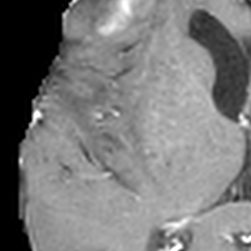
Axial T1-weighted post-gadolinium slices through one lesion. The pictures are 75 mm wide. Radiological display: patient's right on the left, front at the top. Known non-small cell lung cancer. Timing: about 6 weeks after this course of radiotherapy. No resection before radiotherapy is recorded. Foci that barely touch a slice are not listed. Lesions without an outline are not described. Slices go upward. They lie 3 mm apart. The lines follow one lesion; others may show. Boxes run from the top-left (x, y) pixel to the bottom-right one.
Slice 1: the lesion has no outline here.
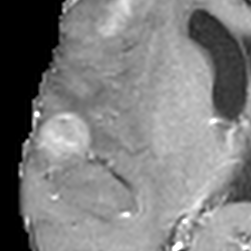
Slice 2: 17 × 15 mm, box (39, 109) to (93, 159).
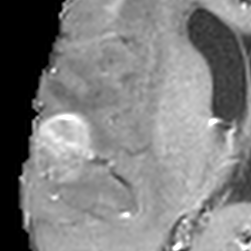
Slice 3: 22 × 20 mm, box (35, 112) to (95, 183).
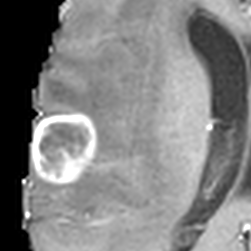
Slice 4: 25 × 20 mm, with a necrotic core, box (29, 112) to (99, 186).
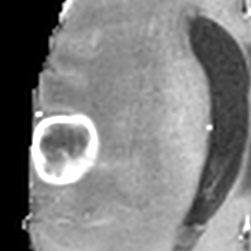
Slice 5: 24 × 21 mm, with a necrotic core, box (32, 115) to (99, 186).
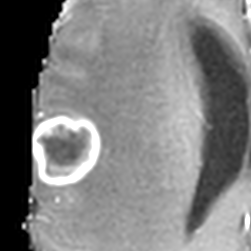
Slice 6: 24 × 21 mm, with a necrotic core, box (32, 114) to (99, 186).
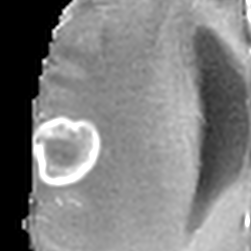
Slice 7: 23 × 21 mm, with a necrotic core, box (32, 115) to (99, 189).
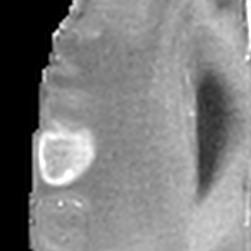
Slice 8: 20 × 18 mm, with a necrotic core, box (37, 122) to (96, 186).
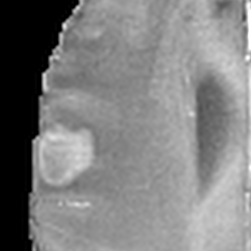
Slice 9: 20 × 18 mm, with a necrotic core, box (35, 126) to (93, 186).
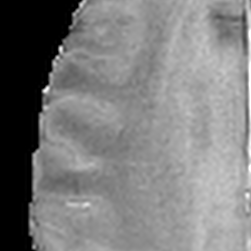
Slice 10: the lesion has no outline here.
There is an enhancing lesion in the right frontoparietal region. It measures 25 × 20 mm in the axial plane and 25 mm in total height, with a volume of 7.3 mL. About 22% of the lesion is necrotic.